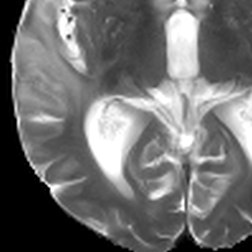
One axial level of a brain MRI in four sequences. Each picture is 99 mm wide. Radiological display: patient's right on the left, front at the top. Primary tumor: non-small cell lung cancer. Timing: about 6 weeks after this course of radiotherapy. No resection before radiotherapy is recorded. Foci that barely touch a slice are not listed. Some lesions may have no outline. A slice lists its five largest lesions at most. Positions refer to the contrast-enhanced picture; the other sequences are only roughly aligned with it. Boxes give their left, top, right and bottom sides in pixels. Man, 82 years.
T2-weighted image.
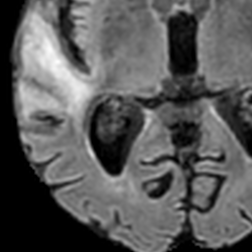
T2 FLAIR image.
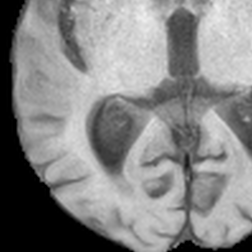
Unenhanced T1-weighted image.
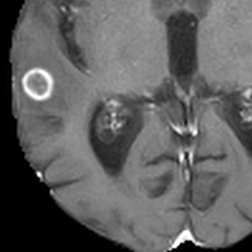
T1-weighted post-gadolinium image.
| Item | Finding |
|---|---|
| Lesion 1 | metastasis in the right temporal lobe, 15 × 13 mm, necrotic center, edema 36 × 18 mm; box left=20, top=68, right=55, bottom=101 |